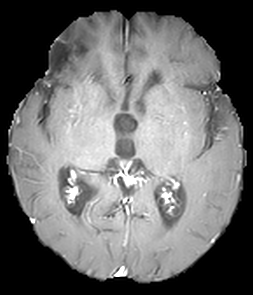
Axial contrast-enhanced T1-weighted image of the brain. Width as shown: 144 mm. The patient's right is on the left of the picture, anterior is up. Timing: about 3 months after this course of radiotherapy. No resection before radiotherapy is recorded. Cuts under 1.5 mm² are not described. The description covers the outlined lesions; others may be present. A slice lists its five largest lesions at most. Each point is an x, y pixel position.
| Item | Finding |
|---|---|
| Lesion 1 | sheet-like enhancing lesion over the right frontal region, 20 × 14 mm; (60, 54) |